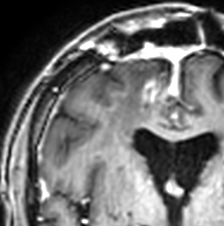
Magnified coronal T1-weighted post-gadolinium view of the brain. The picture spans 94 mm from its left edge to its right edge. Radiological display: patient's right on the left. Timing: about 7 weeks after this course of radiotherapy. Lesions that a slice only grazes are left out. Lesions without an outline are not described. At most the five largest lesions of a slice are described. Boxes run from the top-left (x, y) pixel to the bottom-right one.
A lesion in the right frontal lobe measures 28 × 23 mm. Location in the picture: box (122, 63) to (178, 123).